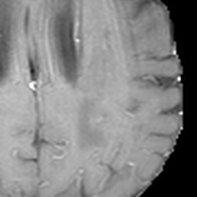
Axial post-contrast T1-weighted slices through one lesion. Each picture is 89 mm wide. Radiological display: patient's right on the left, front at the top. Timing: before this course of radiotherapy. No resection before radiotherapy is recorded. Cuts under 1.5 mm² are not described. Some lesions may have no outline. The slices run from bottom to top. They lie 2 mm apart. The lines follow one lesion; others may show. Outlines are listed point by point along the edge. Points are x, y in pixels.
Slice 1: the lesion has no outline here.
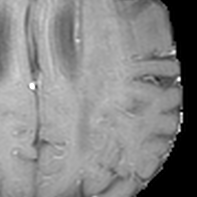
Slice 2: 6 × 6 mm, faint, outline (96, 136) (102, 136) (106, 140) (105, 145) (101, 148) (96, 148) (92, 144) (93, 138).
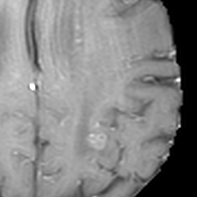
Slice 3: 11 × 9 mm, faint, outline (95, 126) (98, 126) (98, 129) (106, 136) (106, 146) (102, 150) (95, 150) (90, 147) (86, 141) (86, 136) (96, 130).
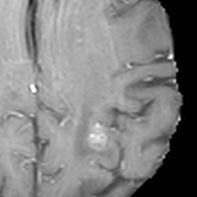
Slice 4: 14 × 11 mm, outline (96, 123) (106, 129) (106, 133) (112, 141) (112, 147) (107, 152) (93, 150) (86, 141) (90, 126).
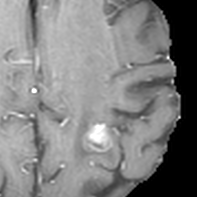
Slice 5: 14 × 14 mm, outline (95, 123) (105, 123) (110, 130) (112, 147) (107, 152) (95, 152) (83, 144) (86, 132).
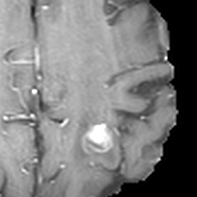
Slice 6: 16 × 15 mm, outline (98, 123) (105, 123) (108, 126) (112, 132) (114, 145) (107, 152) (94, 152) (88, 154) (84, 150) (81, 140) (86, 128) (89, 125).
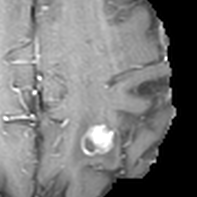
Slice 7: 17 × 14 mm, with a necrotic core, outline (91, 125) (104, 125) (114, 132) (109, 152) (91, 156) (83, 153) (81, 140).
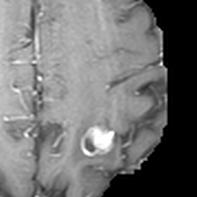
Slice 8: 18 × 14 mm, with a necrotic core, outline (96, 125) (109, 131) (114, 130) (117, 137) (109, 152) (86, 156) (81, 149) (81, 140) (86, 132).
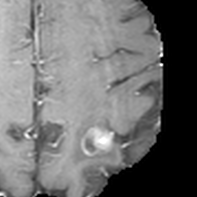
Slice 9: 18 × 14 mm, with a necrotic core, outline (93, 127) (114, 130) (117, 134) (112, 147) (97, 159) (84, 154) (80, 146) (81, 133).
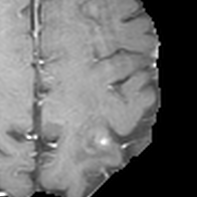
Slice 10: 13 × 9 mm, faint, outline (99, 132) (105, 132) (110, 137) (110, 147) (103, 154) (92, 156) (88, 154) (85, 149) (87, 144) (95, 143) (94, 138).
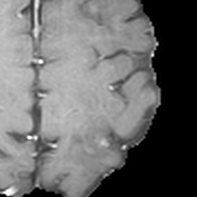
Slice 11: 10 × 5 mm, faint, outline (99, 141) (105, 141) (108, 144) (107, 148) (99, 154) (90, 154) (88, 148).
Findings: The images show a metastatic lesion in the left parietal lobe. It measures 18 × 14 mm in the axial plane and 19 mm in total height, with a volume of 2.2 mL. About 8% of the lesion is necrotic.